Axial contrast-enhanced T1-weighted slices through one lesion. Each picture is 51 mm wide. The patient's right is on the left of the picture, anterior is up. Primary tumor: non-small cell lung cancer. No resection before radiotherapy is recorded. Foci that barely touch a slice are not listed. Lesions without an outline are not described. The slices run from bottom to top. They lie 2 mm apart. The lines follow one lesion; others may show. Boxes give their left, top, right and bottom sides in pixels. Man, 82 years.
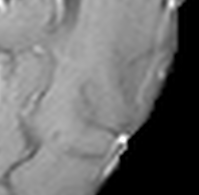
Slice 1: the lesion has no outline here.
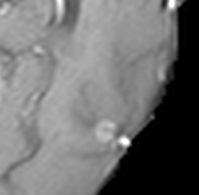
Slice 2: 7 × 6 mm, faint, box left=96, top=119, right=116, bottom=143.
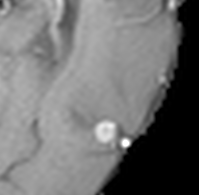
Slice 3: 7 × 6 mm, box left=96, top=119, right=116, bottom=143.
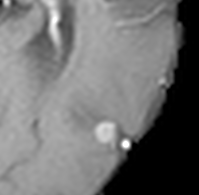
Slice 4: 6 × 6 mm, box left=96, top=123, right=116, bottom=143.
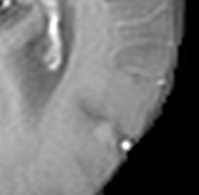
Slice 5: 5 × 4 mm, faint, box left=96, top=123, right=112, bottom=139.
{"lesion": "enhancing metastasis in the left temporo-occipital region", "size": "7 × 6 mm axial, 8 mm high, 0.19 mL"}